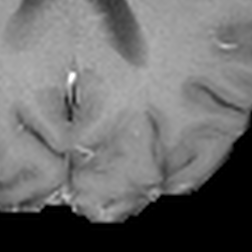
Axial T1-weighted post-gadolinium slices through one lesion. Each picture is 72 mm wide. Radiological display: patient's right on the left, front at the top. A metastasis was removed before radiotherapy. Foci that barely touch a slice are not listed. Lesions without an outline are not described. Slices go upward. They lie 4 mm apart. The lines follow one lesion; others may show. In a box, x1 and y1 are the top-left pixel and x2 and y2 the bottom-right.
Slice 1: the lesion has no outline here.
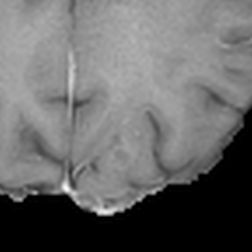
Slice 2: 9 × 6 mm, faint, box x1=110 y1=137 x2=135 y2=167.
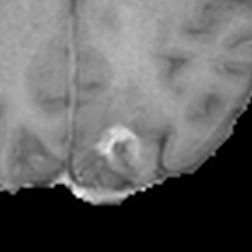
Slice 3: 19 × 14 mm, box x1=94 y1=124 x2=156 y2=184.
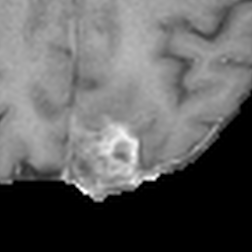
Slice 4: 24 × 23 mm, box x1=79 y1=116 x2=158 y2=198.
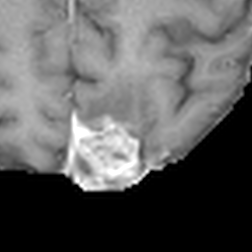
Slice 5: 30 × 23 mm, box x1=62 y1=112 x2=163 y2=192.
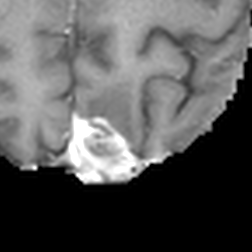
Slice 6: 31 × 21 mm, box x1=60 y1=111 x2=169 y2=185.
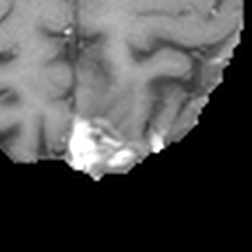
Slice 7: 28 × 19 mm, box x1=65 y1=117 x2=164 y2=181.
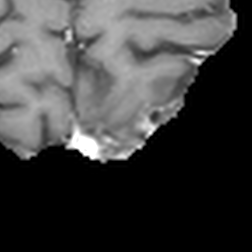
Slice 8: 19 × 9 mm, box x1=67 y1=126 x2=132 y2=163.
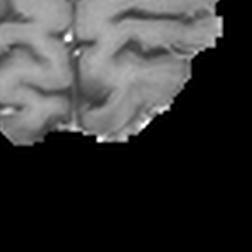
Slice 9: the lesion has no outline here.
{"lesion": "enhancing tissue at the site of surgery in the left parieto-occipital region", "size": "31 × 21 mm axial, 27 mm high, 7.0 mL"}